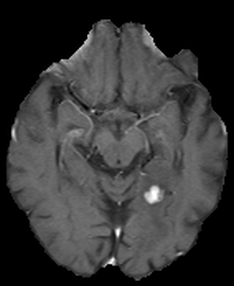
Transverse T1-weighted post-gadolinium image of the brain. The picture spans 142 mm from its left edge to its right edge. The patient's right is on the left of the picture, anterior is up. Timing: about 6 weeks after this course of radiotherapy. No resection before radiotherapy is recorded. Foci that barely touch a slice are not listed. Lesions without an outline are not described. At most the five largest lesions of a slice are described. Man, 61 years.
- There is a metastasis near the tentorium on the left, measuring 14 × 13 mm.